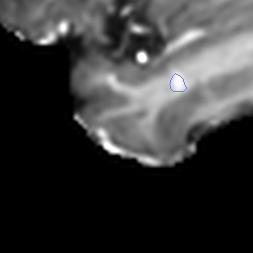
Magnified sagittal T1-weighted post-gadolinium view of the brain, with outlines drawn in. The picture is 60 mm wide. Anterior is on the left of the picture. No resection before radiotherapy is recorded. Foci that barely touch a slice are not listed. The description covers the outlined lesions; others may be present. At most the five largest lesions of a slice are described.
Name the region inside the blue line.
There is an enhancing lesion in the left temporal lobe, measuring 4 mm.